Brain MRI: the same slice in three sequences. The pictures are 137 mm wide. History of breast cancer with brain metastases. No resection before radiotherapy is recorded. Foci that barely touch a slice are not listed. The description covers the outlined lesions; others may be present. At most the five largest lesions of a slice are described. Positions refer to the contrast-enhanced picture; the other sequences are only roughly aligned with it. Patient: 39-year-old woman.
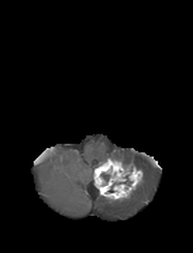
Post-contrast T1-weighted image.
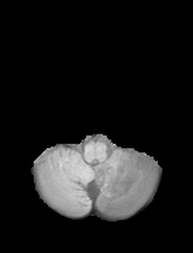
Pre-contrast T1-weighted image.
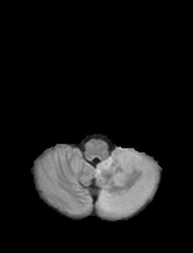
FLAIR image.
- A metastasis, 38 × 32 mm, lies in the left cerebellar hemisphere. It is partly non-enhancing, probably from necrosis. Bright T2/FLAIR signal (edema or treatment change) of 48 × 44 mm surrounds it.